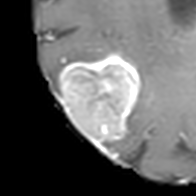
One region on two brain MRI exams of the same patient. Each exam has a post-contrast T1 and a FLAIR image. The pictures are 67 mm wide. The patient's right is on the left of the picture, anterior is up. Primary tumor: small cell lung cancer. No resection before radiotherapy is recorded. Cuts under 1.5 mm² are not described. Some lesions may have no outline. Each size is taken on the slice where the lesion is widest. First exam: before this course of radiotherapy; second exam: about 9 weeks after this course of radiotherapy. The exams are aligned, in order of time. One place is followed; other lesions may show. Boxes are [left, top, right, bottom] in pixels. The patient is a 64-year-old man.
First exam: 36 × 29 mm, 18 mL, box [57, 51, 142, 151].
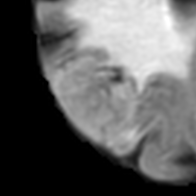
First exam, FLAIR: edema 49 × 32 mm at this level, 52 mL in all.
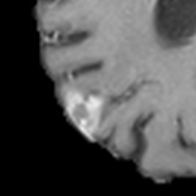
Second exam: 19 × 14 mm, 1.5 mL, box [66, 89, 101, 139].
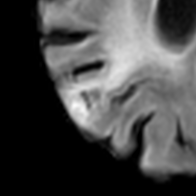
Second exam, FLAIR: edema 27 × 16 mm at this level, 4.8 mL in all.
{"lesion": "lesion in the right parieto-occipital region", "second exam": "is smaller: 19 mm, previously 36 mm (volume 18 to 1.5 mL)", "edema": "decreased, 52 to 4.8 mL"}